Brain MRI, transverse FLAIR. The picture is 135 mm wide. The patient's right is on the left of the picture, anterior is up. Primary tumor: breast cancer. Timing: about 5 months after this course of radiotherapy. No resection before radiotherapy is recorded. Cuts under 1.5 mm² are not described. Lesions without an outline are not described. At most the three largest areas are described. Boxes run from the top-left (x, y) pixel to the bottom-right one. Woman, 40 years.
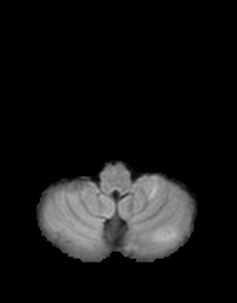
Bright signal of 14 × 8 mm, edema or treatment change, lies around a 9 × 5 mm lesion in the left cerebellar hemisphere. Extent of the bright signal: box (152, 227) to (175, 241). Bright signal of 8 × 3 mm, edema or treatment change, borders a 10 × 6 mm lesion in the left cerebellar hemisphere. Extent of the bright signal: box (145, 182) to (150, 196).